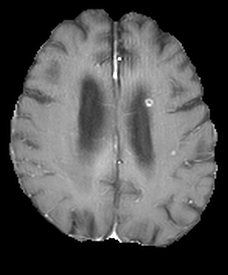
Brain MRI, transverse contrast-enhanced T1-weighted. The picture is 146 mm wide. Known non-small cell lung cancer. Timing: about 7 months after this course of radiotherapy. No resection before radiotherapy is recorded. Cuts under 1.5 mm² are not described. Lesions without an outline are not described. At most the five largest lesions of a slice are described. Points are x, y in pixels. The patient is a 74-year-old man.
Two lesions are outlined on this slice. In the left frontal lobe there is an enhancing nodule, 7 × 6 mm. Location in the picture: (149, 102). A faint lesion in the left frontoparietal region measures 4 mm. Position: (173, 153).